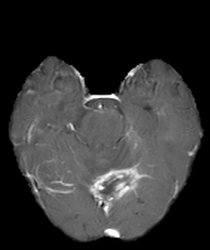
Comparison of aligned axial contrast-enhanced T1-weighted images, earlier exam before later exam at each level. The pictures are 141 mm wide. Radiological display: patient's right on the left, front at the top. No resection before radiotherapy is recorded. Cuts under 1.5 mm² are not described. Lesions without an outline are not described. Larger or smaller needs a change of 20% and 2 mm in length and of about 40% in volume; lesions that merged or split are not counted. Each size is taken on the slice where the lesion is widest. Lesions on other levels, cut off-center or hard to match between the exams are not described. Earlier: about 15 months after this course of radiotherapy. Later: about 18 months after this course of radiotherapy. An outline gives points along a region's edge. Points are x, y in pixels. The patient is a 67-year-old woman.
Level 1, earlier: lesion on both sides of the midline, 42 mm, outline 134,165 139,165 138,169 143,175 140,185 122,199 112,209 109,218 105,218 89,191 90,185 107,171.
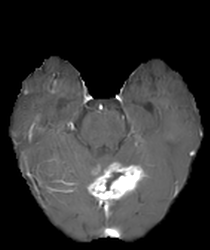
Level 1, later: the lesion on both sides of the midline measures 41 mm, previously 42 mm (volume 9.9 to 11 mL), outline 114,162 136,163 144,169 146,177 134,193 106,204 91,196 88,188.
Outlined metastases on the whole exam: one earlier, one now. Their volume is 11 mL, previously 9.9 mL.